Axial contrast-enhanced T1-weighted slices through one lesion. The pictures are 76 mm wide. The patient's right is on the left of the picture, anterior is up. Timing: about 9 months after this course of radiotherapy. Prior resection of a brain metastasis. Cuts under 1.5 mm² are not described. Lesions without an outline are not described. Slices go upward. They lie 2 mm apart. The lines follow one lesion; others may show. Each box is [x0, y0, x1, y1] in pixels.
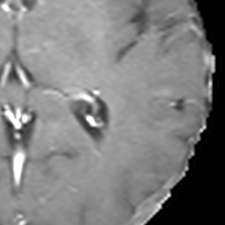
Slice 1: the lesion has no outline here.
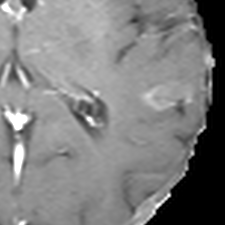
Slice 2: 17 × 10 mm, faint, box [141, 85, 191, 112].
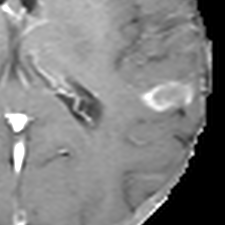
Slice 3: 18 × 11 mm, box [141, 82, 195, 115].
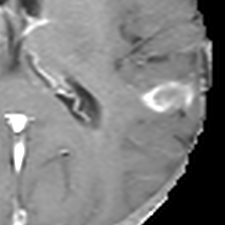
Slice 4: 18 × 11 mm, box [142, 82, 195, 115].
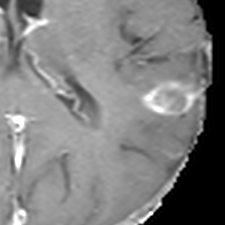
Slice 5: 18 × 12 mm, box [144, 82, 198, 118].
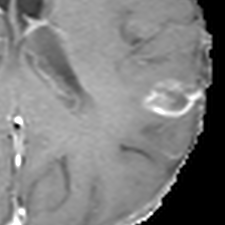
Slice 6: 18 × 13 mm, box [144, 82, 198, 120].
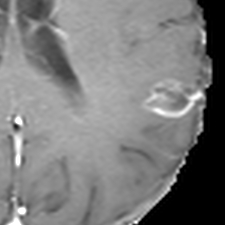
Slice 7: 21 × 17 mm, box [138, 76, 200, 124].
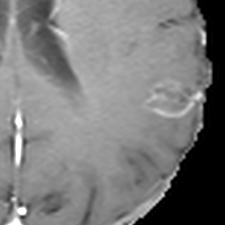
Slice 8: 18 × 13 mm, faint, box [147, 82, 198, 118].
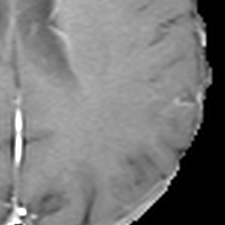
Slice 9: the lesion has no outline here.
- The images show enhancing tissue at the operated site in the left temporoparietal region.
- It measures 21 × 17 mm in the axial plane and 15 mm in total height, with a volume of 1.9 mL.